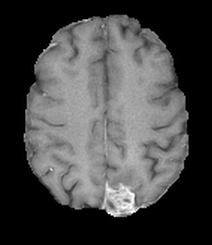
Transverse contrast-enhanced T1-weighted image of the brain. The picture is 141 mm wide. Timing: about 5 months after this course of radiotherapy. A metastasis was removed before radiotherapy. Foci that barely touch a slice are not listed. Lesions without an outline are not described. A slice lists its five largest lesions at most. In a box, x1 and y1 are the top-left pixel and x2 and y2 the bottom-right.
{"lesion 1": "enhancing tissue at the operated site in the left parieto-occipital region, 28 × 24 mm, non-enhancing center; box x1=100 y1=182 x2=139 y2=217"}